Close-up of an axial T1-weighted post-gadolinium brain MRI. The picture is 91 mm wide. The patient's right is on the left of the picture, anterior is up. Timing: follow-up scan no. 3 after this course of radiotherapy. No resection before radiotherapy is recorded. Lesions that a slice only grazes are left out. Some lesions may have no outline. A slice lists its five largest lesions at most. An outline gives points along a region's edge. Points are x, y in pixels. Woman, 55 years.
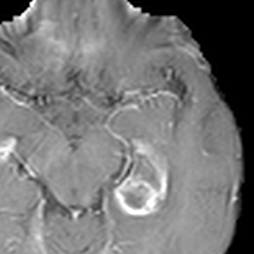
An enhancing mass, 28 × 23 mm, lies in the left cerebral hemisphere. It is partly non-enhancing, probably from necrosis. In the picture: outline (135, 140) (166, 153) (173, 167) (170, 197) (148, 218) (128, 215) (112, 198) (132, 163).